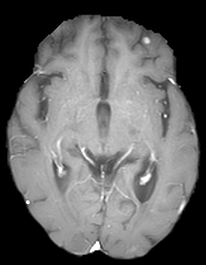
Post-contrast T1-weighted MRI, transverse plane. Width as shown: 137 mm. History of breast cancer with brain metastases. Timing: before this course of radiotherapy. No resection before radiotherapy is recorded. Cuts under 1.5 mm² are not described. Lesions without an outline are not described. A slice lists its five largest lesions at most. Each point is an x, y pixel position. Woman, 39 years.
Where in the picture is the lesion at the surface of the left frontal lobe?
(145, 40).
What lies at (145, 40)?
There is an enhancing metastasis at the surface of the left frontal lobe, measuring 8 × 6 mm.